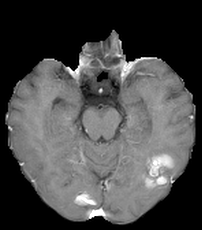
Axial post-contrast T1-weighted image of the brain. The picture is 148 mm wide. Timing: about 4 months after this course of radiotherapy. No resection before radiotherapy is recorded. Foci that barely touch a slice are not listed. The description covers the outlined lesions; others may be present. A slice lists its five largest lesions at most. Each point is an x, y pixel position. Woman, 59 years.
In the left temporo-occipital region there is a metastasis, 15 × 13 mm. Location in the picture: (156, 168).